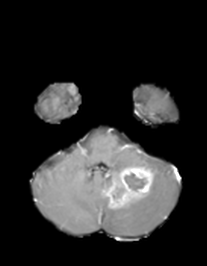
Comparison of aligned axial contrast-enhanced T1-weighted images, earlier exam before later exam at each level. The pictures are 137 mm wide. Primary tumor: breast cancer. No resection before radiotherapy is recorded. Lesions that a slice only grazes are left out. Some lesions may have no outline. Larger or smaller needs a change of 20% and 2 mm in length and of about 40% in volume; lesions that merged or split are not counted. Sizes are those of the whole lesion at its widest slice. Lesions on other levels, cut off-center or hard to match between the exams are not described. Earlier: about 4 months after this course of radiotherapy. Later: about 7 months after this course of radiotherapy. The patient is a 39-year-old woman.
Level 1, earlier: lesion in the left cerebellar hemisphere, 40 mm.
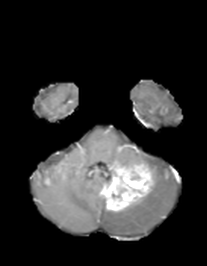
Level 1, later: the lesion in the left cerebellar hemisphere measures 41 mm against 40 mm before (volume 16 to 21 mL).
Findings: Lesions described: one.